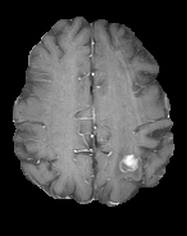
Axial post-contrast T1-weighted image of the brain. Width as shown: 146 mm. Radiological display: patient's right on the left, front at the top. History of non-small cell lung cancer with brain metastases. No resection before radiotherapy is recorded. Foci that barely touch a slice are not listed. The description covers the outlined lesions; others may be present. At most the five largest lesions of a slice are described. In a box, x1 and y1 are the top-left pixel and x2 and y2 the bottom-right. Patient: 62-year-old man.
Findings: A metastasis in the left parietal lobe measures 16 × 15 mm. Its center does not enhance, in keeping with necrosis. Position: box x1=119 y1=154 x2=139 y2=173.
Impression: Metastatic lesion in the left parietal lobe.